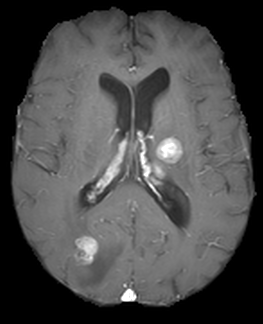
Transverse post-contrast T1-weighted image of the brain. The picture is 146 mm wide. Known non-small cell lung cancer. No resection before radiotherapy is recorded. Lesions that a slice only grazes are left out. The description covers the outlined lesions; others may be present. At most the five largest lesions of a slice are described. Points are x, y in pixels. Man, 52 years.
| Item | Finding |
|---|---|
| Outlined lesions | 2 |
| Lesion 1 | enhancing lesion in the right parieto-occipital region, 17 × 15 mm; (87, 248) |
| Lesion 2 | enhancing lesion in the left deep gray matter, 17 × 16 mm; (170, 150) |